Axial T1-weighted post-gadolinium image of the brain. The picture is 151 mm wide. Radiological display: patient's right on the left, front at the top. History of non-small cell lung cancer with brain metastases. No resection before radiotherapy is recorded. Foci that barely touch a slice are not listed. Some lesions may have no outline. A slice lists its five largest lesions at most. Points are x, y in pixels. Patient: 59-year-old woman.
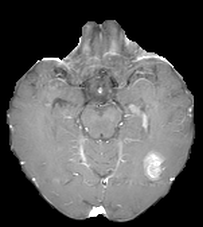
- There is an enhancing mass in the left cerebral hemisphere, measuring 23 × 20 mm. In the picture: (153, 169).